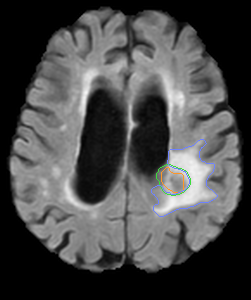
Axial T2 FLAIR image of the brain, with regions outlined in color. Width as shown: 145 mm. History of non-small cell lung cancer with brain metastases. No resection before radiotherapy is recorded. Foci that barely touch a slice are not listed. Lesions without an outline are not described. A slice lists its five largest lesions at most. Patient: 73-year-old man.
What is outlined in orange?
The necrotic core, 16 × 12 mm.
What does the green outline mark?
A lesion in the left frontoparietal region measures 20 × 16 mm.
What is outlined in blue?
FLAIR-bright signal (edema or treatment change), covering 7.4 cm² of this slice.